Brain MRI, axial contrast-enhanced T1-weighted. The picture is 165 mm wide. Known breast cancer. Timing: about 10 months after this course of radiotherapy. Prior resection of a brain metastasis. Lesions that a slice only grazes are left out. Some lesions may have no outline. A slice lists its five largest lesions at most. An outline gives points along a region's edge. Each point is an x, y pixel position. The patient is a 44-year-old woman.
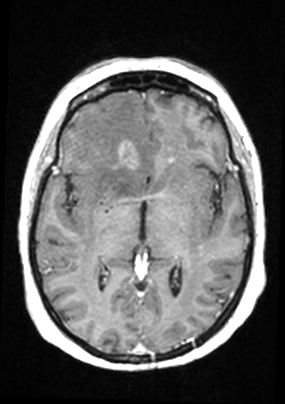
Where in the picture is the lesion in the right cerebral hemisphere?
Outline 121,139 130,139 136,145 139,153 139,165 134,170 124,167 114,170 110,168 118,160 116,148 117,143.
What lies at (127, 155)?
An enhancing metastasis, 21 × 17 mm, lies in the right cerebral hemisphere.